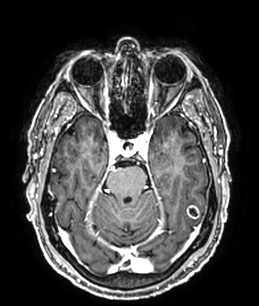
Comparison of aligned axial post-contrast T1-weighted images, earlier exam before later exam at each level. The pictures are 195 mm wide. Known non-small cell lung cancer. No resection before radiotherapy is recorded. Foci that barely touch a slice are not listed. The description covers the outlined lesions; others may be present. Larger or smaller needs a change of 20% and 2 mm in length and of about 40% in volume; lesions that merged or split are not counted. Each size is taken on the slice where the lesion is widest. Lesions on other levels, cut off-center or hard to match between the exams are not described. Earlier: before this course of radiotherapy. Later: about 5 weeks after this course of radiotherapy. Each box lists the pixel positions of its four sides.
Level 1, earlier: lesion in the left temporal lobe, 14 mm, box left=185, top=204, right=200, bottom=220.
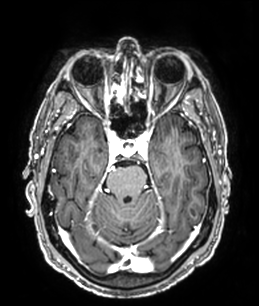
Level 1, later: the lesion in the left temporal lobe has shrunk from 14 to 11 mm (volume 0.78 to 0.27 mL), box left=188, top=205, right=198, bottom=219.
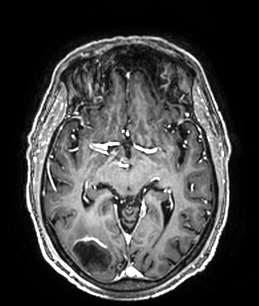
Level 2, earlier: lesion in the right parieto-occipital region, 33 mm, box left=73, top=236, right=111, bottom=272.
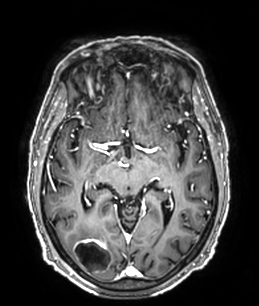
Level 2, later: the lesion in the right parieto-occipital region is about the same size (33 and 32 mm), box left=73, top=238, right=111, bottom=273.
- Outlined metastases on the whole exam: two earlier, two now.
- Their total volume went from 12 to 11 mL.
- Among the lesions described: one smaller and one stable.